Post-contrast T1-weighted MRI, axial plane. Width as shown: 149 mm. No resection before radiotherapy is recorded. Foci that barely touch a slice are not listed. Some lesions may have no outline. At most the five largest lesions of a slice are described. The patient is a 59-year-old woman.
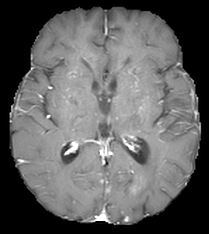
Findings: At the surface of the left occipital region there is a metastasis, 6 × 5 mm.
Impression: Enhancing nodule at the surface of the left occipital region.